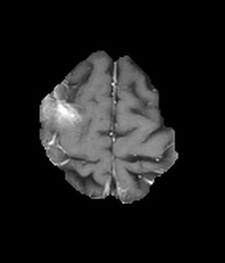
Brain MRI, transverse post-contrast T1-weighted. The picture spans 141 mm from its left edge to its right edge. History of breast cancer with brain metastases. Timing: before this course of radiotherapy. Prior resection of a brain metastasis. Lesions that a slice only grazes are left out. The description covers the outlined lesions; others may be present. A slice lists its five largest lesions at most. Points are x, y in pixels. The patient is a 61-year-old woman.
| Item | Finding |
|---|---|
| Lesion 1 | enhancing tissue at the operated site in the right frontoparietal region, 28 × 18 mm; (62, 109) |